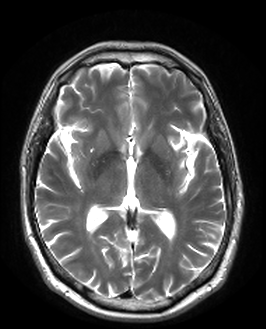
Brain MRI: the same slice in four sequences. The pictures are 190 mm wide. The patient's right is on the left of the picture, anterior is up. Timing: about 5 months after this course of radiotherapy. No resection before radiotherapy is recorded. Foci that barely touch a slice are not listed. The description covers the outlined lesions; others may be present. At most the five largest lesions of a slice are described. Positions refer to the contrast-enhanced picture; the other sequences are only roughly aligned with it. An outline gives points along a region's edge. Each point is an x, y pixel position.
T2-weighted image.
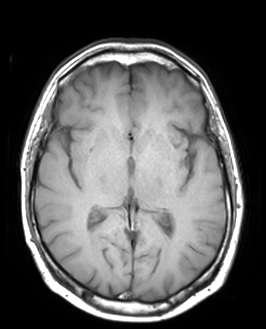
Pre-contrast T1-weighted image.
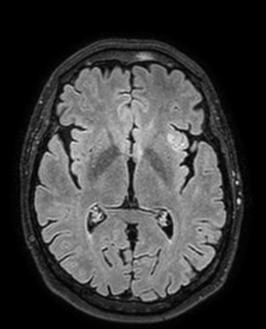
FLAIR image.
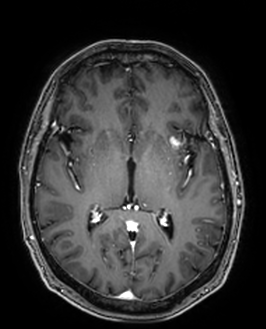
Post-contrast T1-weighted image.
- A metastasis in the left subinsular region measures 13 × 10 mm. Bright T2/FLAIR signal (edema or treatment change) of 11 × 5 mm is outlined beside it. In the picture: outline 172,136 180,141 187,139 187,143 177,150 172,148 169,141.